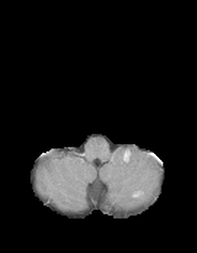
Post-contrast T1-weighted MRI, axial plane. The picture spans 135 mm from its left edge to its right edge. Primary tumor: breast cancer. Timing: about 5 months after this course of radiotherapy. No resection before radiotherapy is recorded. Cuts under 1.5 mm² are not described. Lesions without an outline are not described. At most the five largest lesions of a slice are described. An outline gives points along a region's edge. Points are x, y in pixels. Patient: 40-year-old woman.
An enhancing lesion, 10 × 6 mm, lies in the left cerebellar hemisphere. Location in the picture: outline (125, 150) (132, 150) (128, 164) (123, 162). A poorly enhancing lesion in the left cerebellar hemisphere measures 9 × 5 mm. Position: outline (140, 190) (144, 191) (143, 194) (137, 198) (132, 198) (131, 194) (134, 191).